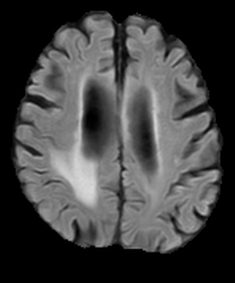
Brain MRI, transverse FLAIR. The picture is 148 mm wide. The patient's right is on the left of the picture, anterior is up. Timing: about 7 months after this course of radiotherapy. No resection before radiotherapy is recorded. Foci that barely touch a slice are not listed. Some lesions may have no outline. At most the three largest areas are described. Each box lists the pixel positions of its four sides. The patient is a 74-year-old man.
An area of bright signal 35 × 20 mm across, edema or treatment change, touches no outlined lesion on this slice. Extent of the bright signal: box left=55, top=153, right=97, bottom=203. Bright signal of 14 × 3 mm, edema or treatment change, borders a 7 × 6 mm lesion in the left frontal lobe. Extent of the bright signal: box left=154, top=110, right=157, bottom=132.